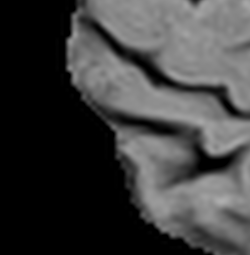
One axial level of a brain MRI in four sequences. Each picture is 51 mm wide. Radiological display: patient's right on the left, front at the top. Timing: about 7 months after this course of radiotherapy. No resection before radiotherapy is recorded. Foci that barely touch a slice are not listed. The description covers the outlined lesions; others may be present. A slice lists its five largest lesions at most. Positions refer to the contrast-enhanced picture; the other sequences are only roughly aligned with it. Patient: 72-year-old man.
FLAIR image.
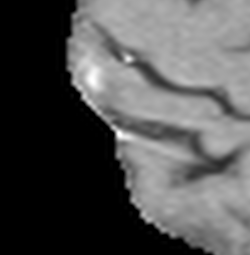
Post-contrast T1-weighted image.
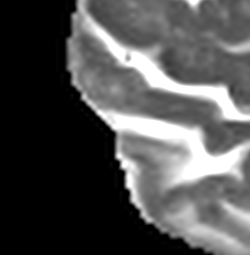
T2-weighted image.
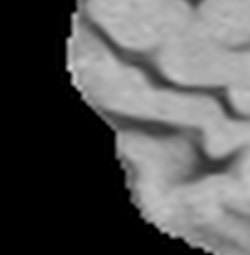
Unenhanced T1-weighted image.
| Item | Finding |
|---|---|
| Lesion 1 | enhancing nodule at the surface of the right frontoparietal region, 7 × 5 mm, no edema outlined |